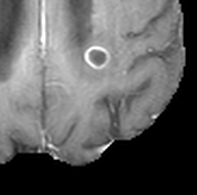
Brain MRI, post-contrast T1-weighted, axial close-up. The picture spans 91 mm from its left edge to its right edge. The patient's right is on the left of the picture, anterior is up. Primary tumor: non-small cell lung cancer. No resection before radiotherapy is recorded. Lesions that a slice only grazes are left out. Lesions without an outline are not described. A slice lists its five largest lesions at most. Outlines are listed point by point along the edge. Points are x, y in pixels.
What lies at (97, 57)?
A metastasis, 14 × 12 mm, lies in the left frontoparietal region. Its center does not enhance, in keeping with necrosis.
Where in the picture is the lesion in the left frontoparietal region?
Outline 95,43 107,47 112,56 110,66 102,71 91,69 84,60 85,50.
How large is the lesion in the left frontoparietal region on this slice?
About 14 × 12 mm.